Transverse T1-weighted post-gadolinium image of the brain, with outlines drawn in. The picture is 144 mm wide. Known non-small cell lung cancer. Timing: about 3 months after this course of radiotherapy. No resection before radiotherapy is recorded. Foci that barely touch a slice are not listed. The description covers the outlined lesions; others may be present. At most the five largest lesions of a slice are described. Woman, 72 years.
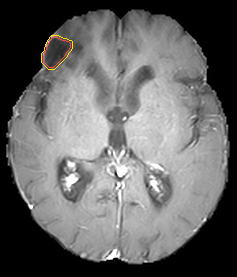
Yellow: tumor; red: necrotic core.
{"lesion 1": "thin, surface-based enhancing metastasis over the right frontal region, 22 × 18 mm"}